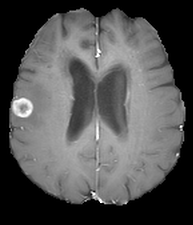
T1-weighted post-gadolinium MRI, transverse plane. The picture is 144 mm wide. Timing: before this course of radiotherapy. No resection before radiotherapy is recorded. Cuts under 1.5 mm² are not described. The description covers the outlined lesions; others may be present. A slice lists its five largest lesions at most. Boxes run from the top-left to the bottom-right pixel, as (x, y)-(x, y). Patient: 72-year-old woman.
- An enhancing metastasis in the right frontoparietal region measures 18 × 16 mm. It has a non-enhancing center. In the picture: box (12, 97)-(35, 118).